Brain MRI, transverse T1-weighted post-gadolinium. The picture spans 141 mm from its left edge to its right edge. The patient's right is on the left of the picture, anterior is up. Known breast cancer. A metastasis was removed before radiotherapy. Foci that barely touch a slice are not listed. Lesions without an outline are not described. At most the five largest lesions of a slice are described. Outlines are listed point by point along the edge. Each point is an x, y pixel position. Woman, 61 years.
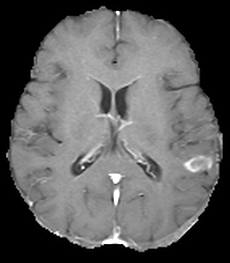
Findings: There is enhancing tissue at the site of surgery in the left temporoparietal region, measuring 18 × 11 mm. Location in the picture: outline 197,155 211,159 214,167 201,175 188,172 184,163, with a gap at outline 195,160 203,160 204,163 200,166 192,167 191,162.
Impression: Enhancing tissue at the operated site in the left temporoparietal region.